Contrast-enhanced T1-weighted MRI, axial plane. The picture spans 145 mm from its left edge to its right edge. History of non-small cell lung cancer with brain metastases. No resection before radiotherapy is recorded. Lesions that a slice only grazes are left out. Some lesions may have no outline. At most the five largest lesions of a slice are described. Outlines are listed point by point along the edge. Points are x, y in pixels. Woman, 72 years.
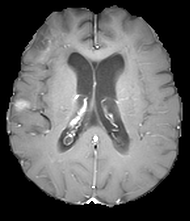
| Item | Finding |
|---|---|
| Lesion 1 | metastatic lesion in the right frontoparietal region, 12 × 10 mm; outline (17, 100) (27, 101) (30, 106) (22, 112) (18, 112) (14, 108) (14, 103) |
| Lesion 2 | poorly enhancing lesion in the right frontal lobe, 36 × 17 mm; outline (46, 23) (52, 25) (51, 28) (54, 32) (52, 49) (39, 63) (25, 64) (23, 59) (31, 48) (38, 34) (38, 29) |